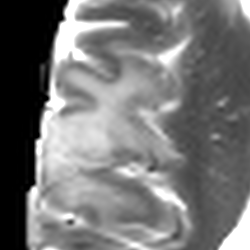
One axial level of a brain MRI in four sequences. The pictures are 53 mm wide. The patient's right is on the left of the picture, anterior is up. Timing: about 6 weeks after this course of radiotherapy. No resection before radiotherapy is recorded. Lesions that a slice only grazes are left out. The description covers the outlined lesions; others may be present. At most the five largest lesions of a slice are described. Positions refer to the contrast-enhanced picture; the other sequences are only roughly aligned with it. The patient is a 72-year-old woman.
T2-weighted image.
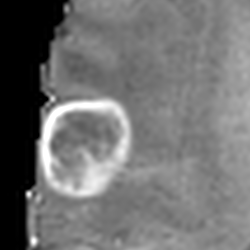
T1-weighted post-gadolinium image.
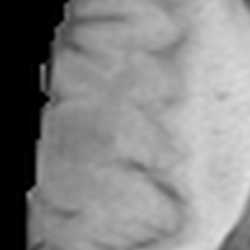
Pre-contrast T1-weighted image.
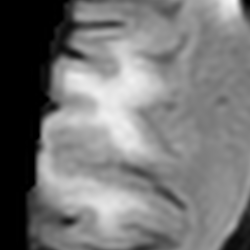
T2 FLAIR image.
{"lesion 1": "metastasis in the right frontoparietal region, 25 × 20 mm, necrotic center, edema 25 × 15 mm beside it"}